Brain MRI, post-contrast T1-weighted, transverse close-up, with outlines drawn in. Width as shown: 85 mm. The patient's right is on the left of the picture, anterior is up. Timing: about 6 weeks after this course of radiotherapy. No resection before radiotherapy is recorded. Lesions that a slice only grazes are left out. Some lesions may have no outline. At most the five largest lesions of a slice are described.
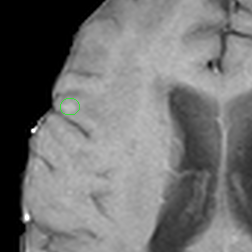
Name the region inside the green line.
A poorly enhancing lesion in the right frontal lobe measures 6 × 6 mm.